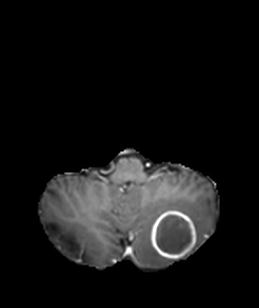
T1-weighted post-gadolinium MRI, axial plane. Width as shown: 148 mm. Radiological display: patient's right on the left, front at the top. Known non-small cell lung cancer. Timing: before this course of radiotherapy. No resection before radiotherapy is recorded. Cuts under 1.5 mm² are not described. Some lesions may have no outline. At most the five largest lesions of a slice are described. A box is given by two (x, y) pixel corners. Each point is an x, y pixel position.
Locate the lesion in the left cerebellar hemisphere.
Box (150, 211)-(197, 260).
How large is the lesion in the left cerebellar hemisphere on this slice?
About 29 × 27 mm.